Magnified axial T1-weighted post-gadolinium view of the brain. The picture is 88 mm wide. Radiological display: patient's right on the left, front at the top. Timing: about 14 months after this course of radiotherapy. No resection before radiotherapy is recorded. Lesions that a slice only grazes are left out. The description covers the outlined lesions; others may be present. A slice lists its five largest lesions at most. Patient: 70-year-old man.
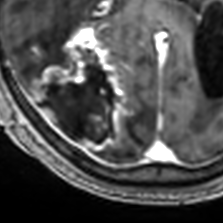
- A ring-enhancing metastasis, 54 × 42 mm, lies in the right cerebral hemisphere. It is partly non-enhancing, probably from necrosis.